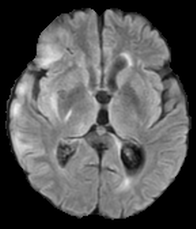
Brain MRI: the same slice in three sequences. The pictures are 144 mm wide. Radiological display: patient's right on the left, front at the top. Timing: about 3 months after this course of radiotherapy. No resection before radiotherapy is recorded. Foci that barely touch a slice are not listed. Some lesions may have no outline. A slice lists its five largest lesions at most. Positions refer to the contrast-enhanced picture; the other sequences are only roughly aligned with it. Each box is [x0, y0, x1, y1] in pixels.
T2 FLAIR image.
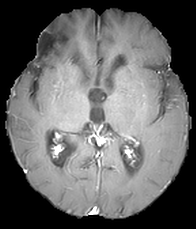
T1-weighted post-gadolinium image.
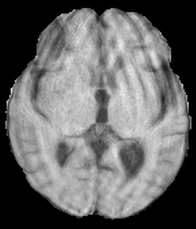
Pre-contrast T1-weighted image.
{"lesion 1": "plaque-like enhancing deposit over the right frontal region, 24 × 15 mm, edema 35 × 21 mm; box [36, 28, 57, 60]"}